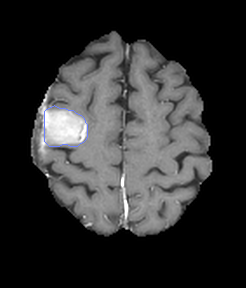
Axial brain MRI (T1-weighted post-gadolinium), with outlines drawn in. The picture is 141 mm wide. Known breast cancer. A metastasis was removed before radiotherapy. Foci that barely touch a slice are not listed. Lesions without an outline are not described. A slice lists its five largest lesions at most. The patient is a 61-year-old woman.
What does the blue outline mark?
There is enhancing tissue at the operated site in the right frontoparietal region, measuring 29 × 25 mm.